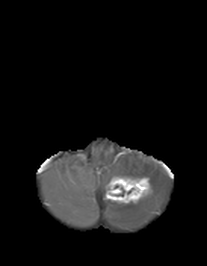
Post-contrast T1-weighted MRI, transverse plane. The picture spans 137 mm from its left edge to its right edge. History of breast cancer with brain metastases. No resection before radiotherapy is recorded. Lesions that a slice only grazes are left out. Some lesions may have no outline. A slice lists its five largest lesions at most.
{"lesion 1": "enhancing lesion in the left cerebellar hemisphere, 31 × 23 mm, necrotic center"}